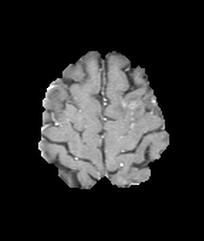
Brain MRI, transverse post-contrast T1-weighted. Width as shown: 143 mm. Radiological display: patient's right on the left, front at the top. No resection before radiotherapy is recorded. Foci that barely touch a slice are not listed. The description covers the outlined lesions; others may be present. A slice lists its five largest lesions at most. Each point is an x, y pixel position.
Findings: A poorly enhancing lesion in the left frontal region measures 11 × 7 mm. In the picture: (131, 105).
Impression: Faint lesion in the left frontal region.